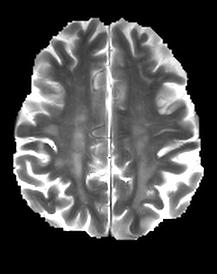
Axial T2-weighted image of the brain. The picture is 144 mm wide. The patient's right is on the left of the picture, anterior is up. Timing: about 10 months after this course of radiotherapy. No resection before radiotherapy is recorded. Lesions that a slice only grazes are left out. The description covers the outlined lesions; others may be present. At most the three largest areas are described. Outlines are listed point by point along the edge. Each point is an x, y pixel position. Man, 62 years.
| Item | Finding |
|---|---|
| Edema 1 | 22 × 17 mm in the left parietal lobe; outline 141,176 144,176 148,180 149,186 145,190 145,192 147,194 157,195 158,200 157,202 142,202 136,208 133,208 133,200 137,195 137,191 139,187 139,178 |